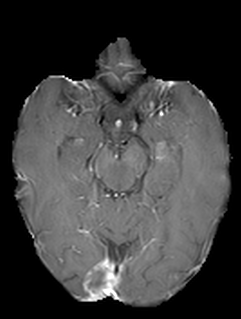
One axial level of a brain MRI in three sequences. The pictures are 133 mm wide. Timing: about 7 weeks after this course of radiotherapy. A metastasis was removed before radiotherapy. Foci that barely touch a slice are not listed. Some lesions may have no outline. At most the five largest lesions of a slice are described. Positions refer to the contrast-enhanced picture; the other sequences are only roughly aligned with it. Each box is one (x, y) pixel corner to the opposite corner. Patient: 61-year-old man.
T1-weighted post-gadolinium image.
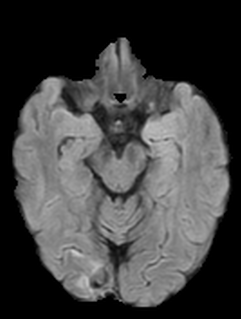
FLAIR image.
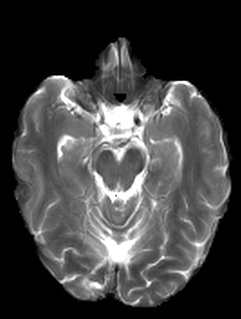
T2-weighted image.
- Near the tentorium on the right there is enhancing tissue at the operated site, 24 × 19 mm. Its center does not enhance. T2/FLAIR-bright signal of 20 × 7 mm, in keeping with edema, is outlined beside it. Location in the picture: box (81, 260) to (115, 298).